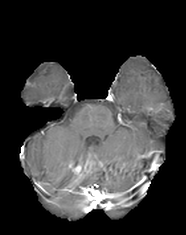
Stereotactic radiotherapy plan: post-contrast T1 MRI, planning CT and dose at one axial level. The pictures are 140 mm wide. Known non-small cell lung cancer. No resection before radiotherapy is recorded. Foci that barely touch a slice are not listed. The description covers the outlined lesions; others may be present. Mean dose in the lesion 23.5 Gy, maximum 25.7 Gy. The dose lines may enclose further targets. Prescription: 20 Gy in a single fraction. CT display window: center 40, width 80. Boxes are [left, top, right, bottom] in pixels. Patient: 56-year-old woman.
In the right cerebellar hemisphere there is an enhancing lesion, 11 × 8 mm in two parts. Position: parts at box [69, 164, 72, 168] and box [71, 164, 82, 175].
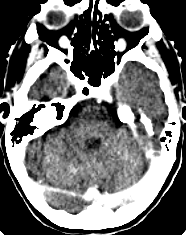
Planning CT at the same level.
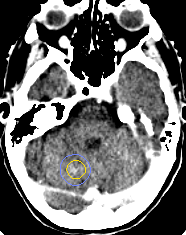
CT with isodose lines: the yellow line is the prescription dose and the blue line half of it.
- On this slice all or nearly all of the lesion lies inside the prescription line.
- The prescription dose covers 85% of the lesion's volume.
- The half-dose line encloses 23 × 22 mm on this slice.